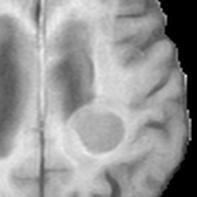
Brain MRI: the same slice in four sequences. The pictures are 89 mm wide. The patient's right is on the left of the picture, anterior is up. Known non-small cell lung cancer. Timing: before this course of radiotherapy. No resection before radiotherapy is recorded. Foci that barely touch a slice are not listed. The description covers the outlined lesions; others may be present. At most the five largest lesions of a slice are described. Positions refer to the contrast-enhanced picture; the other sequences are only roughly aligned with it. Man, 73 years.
Unenhanced T1-weighted image.
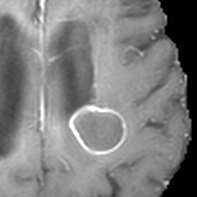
Post-contrast T1-weighted image.
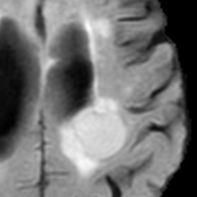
T2 FLAIR image.
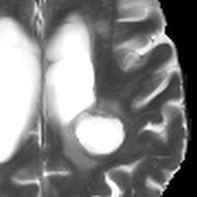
T2-weighted image.
Findings: In the left frontoparietal region there is a ring-enhancing lesion, 28 × 24 mm. A rim of enhancement surrounds a non-enhancing core. Bright T2/FLAIR signal (edema or treatment change) of 31 × 23 mm is outlined beside it.
Impression: Centrally necrotic metastasis in the left frontoparietal region.